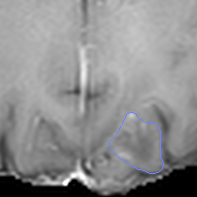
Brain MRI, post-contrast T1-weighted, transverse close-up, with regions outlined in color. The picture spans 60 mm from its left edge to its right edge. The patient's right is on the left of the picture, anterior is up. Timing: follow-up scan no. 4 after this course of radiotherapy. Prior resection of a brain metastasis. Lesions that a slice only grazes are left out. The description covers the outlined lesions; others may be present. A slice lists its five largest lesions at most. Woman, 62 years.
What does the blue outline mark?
There is outlined tissue at the site of surgery in the left parieto-occipital region, measuring 20 × 16 mm. Its enhancement is faint at this level.